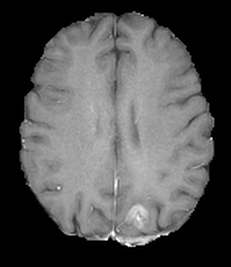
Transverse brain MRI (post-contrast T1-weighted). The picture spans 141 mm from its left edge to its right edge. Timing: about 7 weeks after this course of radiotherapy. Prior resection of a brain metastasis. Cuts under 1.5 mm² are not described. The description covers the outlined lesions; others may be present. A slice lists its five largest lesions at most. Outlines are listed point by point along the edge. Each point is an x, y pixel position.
In the left parieto-occipital region there is enhancing tissue at the site of surgery, 21 × 16 mm. Its center does not enhance. Location in the picture: outline 137,204 143,205 150,213 153,210 157,211 155,219 157,227 152,232 140,232 126,221 127,210.